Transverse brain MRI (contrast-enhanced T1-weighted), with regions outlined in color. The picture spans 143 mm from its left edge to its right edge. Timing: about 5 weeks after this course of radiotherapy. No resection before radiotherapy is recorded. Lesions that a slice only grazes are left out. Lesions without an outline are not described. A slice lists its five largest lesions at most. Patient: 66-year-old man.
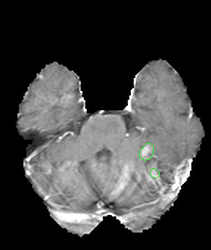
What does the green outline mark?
There is a metastasis in the left cerebellar hemisphere, measuring 24 × 10 mm in two parts.